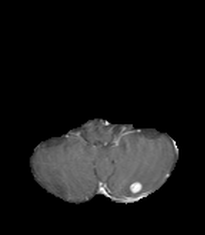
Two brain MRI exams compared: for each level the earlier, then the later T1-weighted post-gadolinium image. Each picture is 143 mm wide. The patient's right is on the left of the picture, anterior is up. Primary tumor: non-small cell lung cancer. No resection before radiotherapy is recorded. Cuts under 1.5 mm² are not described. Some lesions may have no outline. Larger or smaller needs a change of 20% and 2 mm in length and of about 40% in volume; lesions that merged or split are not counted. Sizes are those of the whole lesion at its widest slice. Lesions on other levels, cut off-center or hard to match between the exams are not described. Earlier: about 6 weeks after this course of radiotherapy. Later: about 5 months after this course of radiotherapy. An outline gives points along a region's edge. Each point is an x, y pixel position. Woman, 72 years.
Level 1, earlier: lesion in the left cerebellar hemisphere, 10 mm, outline 135,181 141,182 143,188 132,194 130,186.
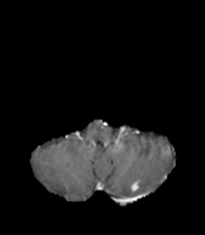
Level 1, later: the lesion in the left cerebellar hemisphere measures 10 mm, previously 10 mm (volume 0.59 to 0.39 mL), outline 136,181 139,181 138,184 140,188 136,192 131,192 130,191 130,185 133,184.
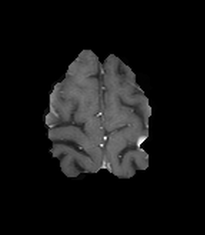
Level 2, earlier: lesion in the left frontoparietal region, 12 mm, outline 144,135 147,137 140,146 140,147 144,151 138,151 137,150 138,138.
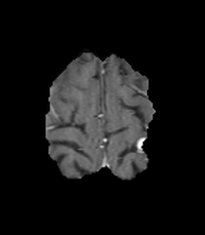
Level 2, later: the lesion in the left frontoparietal region measures 12 mm against 12 mm before (volume 0.27 to 0.40 mL), outline 140,137 146,138 142,146 143,150 142,153 138,152 135,148 135,143 137,139.
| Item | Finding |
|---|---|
| Outlined metastases | 2 earlier, 2 later |
| Their volume | 0.86 to 0.79 mL |